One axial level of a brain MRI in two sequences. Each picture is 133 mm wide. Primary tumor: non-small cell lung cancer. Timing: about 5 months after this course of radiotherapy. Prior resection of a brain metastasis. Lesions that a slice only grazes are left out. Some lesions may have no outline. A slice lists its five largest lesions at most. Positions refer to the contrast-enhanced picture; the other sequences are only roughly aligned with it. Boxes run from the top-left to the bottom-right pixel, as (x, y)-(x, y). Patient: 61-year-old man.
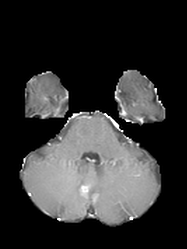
Post-contrast T1-weighted image.
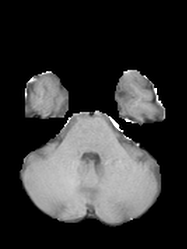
Pre-contrast T1-weighted image.
Two lesions are outlined on this slice. There is an enhancing nodule in the right medial cerebellum, measuring 12 × 9 mm. In the picture: box (78, 183)-(91, 199). A lesion in the left medial cerebellum measures 8 × 6 mm. It barely stands out from the surrounding brain here. In the picture: box (91, 193)-(99, 203).